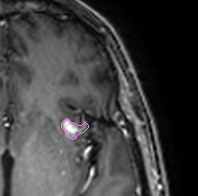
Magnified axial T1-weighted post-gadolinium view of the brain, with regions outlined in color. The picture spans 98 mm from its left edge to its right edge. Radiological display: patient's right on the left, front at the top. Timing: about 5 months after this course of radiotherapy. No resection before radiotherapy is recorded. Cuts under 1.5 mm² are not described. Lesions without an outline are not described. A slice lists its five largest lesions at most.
Magenta: tumor.
An enhancing metastasis, 13 × 9 mm, lies in the left subinsular region.